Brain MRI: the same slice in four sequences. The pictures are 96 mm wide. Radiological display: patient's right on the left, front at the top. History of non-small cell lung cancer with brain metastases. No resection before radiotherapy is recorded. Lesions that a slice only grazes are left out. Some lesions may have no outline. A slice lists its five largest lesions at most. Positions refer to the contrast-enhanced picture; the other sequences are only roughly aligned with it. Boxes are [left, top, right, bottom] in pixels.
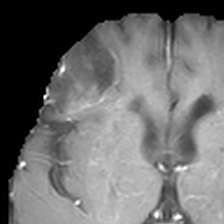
Contrast-enhanced T1-weighted image.
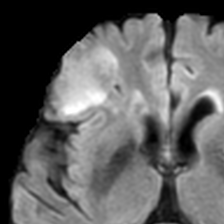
T2 FLAIR image.
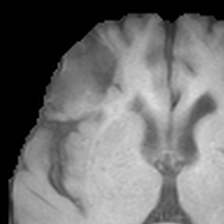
Unenhanced T1-weighted image.
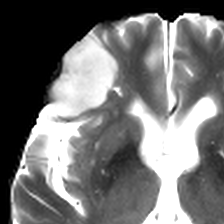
T2-weighted image.
There is a poorly enhancing lesion in the right frontal lobe, measuring 44 × 27 mm. In the picture: box [42, 30, 120, 121].